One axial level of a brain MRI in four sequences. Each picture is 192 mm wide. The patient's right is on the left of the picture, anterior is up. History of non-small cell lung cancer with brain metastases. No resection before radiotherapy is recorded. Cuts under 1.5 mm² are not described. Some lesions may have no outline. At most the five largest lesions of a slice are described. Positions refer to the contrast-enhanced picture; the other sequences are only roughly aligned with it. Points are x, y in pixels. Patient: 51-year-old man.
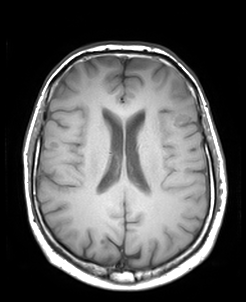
Unenhanced T1-weighted image.
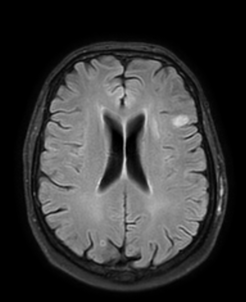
T2 FLAIR image.
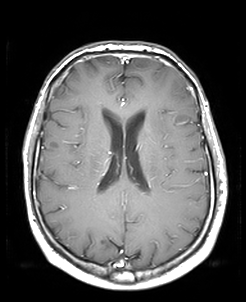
T1-weighted post-gadolinium image.
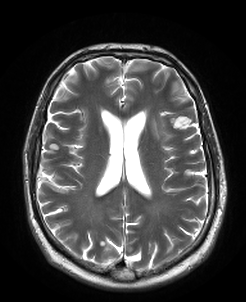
T2-weighted image.
{"lesion 1": "lesion in the left frontal lobe, 12 × 3 mm, faint, edema 15 × 10 mm; (187, 121)"}